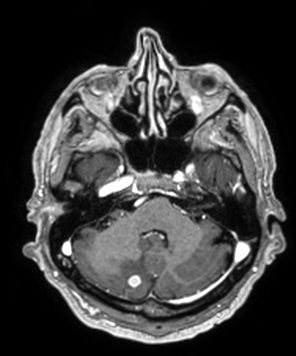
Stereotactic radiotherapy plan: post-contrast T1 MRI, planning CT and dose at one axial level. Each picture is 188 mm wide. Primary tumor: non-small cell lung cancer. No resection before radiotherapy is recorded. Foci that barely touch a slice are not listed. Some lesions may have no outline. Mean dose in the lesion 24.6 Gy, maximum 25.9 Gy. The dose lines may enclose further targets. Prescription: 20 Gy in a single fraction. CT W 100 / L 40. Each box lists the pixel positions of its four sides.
An enhancing lesion in the right cerebellar hemisphere measures 10 × 10 mm. Location in the picture: box left=127, top=274, right=142, bottom=289.
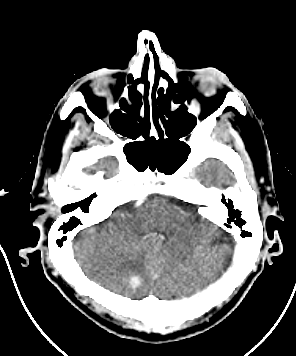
Planning CT at the same level.
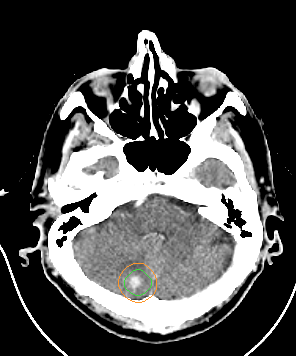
CT with isodose lines: the green line is the prescription dose and the orange line half of it.
On this slice all or nearly all of the lesion lies inside the prescription line. The prescription dose covers 98% of the lesion's volume. The half-dose line encloses 25 × 24 mm on this slice.